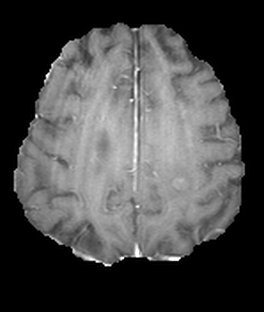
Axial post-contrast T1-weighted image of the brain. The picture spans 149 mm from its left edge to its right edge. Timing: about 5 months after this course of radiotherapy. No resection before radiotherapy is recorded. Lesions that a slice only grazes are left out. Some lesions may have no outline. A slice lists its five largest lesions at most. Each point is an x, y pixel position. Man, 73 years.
{"lesion 1": "lesion in the left frontoparietal region, 10 × 8 mm, faint; (179, 183)"}